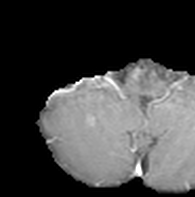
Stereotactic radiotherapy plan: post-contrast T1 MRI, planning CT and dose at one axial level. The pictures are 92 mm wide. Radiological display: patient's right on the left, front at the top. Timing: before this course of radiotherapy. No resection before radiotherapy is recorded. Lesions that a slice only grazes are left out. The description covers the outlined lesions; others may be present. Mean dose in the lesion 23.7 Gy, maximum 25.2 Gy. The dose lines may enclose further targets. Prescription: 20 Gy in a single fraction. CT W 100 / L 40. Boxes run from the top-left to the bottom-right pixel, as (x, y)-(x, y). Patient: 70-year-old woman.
There is a lesion in the right cerebellar hemisphere, measuring 9 × 7 mm. It is faint on this slice. Location in the picture: box (82, 113)-(101, 128).
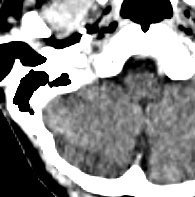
Planning CT at the same level.
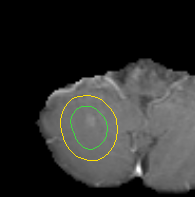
MRI with isodose lines: the green line is the prescription dose and the yellow line half of it.
The prescription line encloses all or nearly all of the lesion on this slice. The prescription dose covers 97% of the lesion's volume.